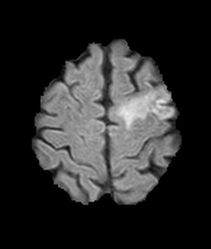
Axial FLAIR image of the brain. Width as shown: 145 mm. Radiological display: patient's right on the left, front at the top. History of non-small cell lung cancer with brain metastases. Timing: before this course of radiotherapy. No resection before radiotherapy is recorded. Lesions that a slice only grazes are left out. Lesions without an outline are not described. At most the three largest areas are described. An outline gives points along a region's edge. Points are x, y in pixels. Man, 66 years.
{"edema 1": "26 × 20 mm; outline 137,97 146,97 148,99 147,116 144,119 136,119 130,128 125,128 123,119 117,118 115,116 115,110 120,109"}